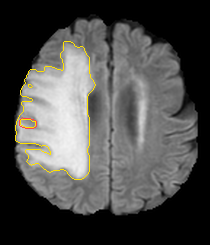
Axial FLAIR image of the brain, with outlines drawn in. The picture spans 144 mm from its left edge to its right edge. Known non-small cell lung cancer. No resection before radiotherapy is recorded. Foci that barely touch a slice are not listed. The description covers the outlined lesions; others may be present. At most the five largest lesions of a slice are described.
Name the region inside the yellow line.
Edema, covering 32.8 cm² of this slice.
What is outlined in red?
A metastasis in the right frontoparietal region measures 12 × 7 mm.